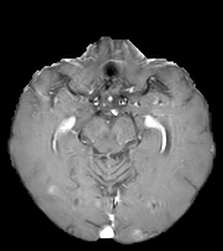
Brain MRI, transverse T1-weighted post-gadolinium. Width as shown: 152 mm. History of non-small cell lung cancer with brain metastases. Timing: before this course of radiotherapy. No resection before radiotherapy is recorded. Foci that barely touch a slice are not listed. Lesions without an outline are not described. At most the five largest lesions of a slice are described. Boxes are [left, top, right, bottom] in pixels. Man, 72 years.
A poorly enhancing lesion, 8 × 8 mm, lies in the right temporo-occipital region. In the picture: box [48, 185, 59, 196]. There is a poorly enhancing lesion in the left occipital lobe, measuring 9 × 9 mm. In the picture: box [132, 229, 144, 241].